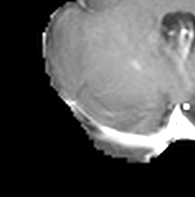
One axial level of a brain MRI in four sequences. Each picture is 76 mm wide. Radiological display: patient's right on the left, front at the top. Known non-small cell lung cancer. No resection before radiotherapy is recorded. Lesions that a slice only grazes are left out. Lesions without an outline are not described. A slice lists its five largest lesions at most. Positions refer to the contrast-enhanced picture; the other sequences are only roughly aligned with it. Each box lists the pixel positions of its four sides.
Post-contrast T1-weighted image.
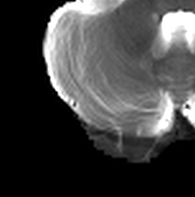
T2-weighted image.
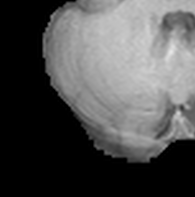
Pre-contrast T1-weighted image.
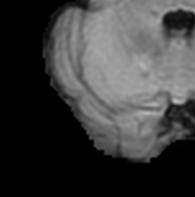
T2 FLAIR image.
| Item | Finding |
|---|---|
| Lesion 1 | faint lesion in the right cerebellar hemisphere, 5 mm, edema 7 × 4 mm beside it; box left=132, top=60, right=142, bottom=71 |